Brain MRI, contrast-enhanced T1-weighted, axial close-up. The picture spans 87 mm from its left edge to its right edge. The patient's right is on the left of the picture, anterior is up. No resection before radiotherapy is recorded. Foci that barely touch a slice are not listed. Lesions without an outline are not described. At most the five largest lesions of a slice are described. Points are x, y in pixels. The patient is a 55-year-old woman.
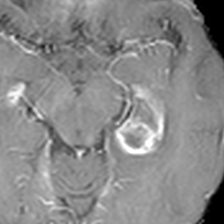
Findings: An enhancing lesion in the left cerebral hemisphere measures 28 × 23 mm. It is partly non-enhancing, probably from necrosis. In the picture: (144, 130).
Impression: Metastasis in the left cerebral hemisphere.